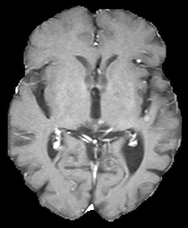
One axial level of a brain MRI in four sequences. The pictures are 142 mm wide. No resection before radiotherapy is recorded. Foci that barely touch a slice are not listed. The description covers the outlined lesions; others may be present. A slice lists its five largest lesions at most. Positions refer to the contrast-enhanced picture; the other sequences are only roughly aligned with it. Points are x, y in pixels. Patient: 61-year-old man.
Post-contrast T1-weighted image.
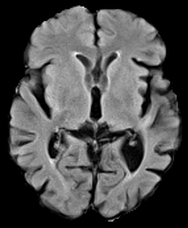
T2 FLAIR image.
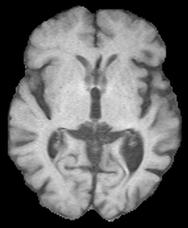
Pre-contrast T1-weighted image.
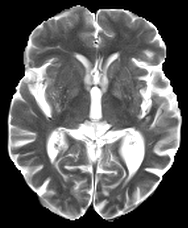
T2-weighted image.
In the left temporo-insular region there is a lesion, 7 × 6 mm. It barely stands out from the surrounding brain here. Edema of 6 × 4 mm is outlined next to it on this slice. Position: (146, 118).